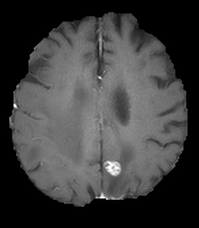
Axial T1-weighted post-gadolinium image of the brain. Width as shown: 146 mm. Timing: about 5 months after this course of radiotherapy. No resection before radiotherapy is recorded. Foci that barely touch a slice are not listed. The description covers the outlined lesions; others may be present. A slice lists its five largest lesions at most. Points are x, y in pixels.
{"lesion 1": "enhancing lesion in the left parietal lobe, 14 × 12 mm; (113, 167)"}